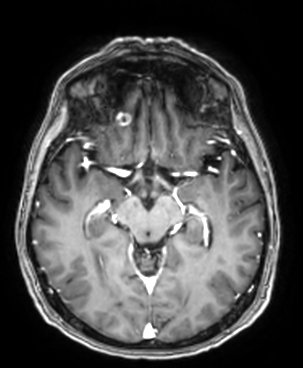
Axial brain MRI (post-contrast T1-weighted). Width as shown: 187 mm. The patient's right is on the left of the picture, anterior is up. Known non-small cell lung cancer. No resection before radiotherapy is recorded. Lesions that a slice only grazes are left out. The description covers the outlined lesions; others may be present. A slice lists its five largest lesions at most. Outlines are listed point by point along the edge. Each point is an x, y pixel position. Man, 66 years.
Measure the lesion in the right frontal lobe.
About 11 × 11 mm.
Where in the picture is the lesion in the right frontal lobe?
Outline 120,111 127,111 132,116 131,125 126,128 119,127 115,119.